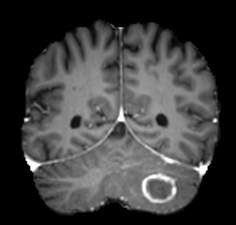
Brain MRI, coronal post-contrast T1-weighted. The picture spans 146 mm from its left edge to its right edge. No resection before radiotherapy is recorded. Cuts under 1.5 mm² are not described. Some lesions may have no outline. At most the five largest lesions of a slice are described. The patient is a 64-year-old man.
A ring-enhancing lesion in the left cerebellar hemisphere measures 23 × 20 mm. It enhances as a rim around a necrotic center.